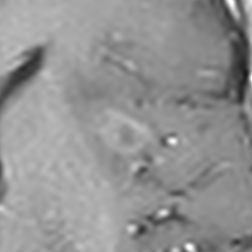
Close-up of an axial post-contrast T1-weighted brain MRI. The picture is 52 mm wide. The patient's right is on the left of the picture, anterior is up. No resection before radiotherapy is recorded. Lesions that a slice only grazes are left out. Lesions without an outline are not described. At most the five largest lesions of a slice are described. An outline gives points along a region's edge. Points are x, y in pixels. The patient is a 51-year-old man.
A faint lesion, 12 × 9 mm, lies in the left subinsular region. Position: outline (107, 108) (148, 125) (153, 142) (132, 158) (110, 153) (98, 139) (98, 123).